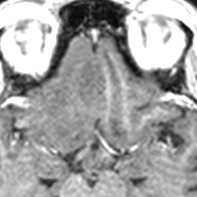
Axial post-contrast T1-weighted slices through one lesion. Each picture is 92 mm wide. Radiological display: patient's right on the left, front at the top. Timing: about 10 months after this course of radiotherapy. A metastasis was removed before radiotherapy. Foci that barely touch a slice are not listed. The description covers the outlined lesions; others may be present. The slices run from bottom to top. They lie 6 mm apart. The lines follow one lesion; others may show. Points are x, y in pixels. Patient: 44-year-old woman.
Slice 1: the lesion has no outline here.
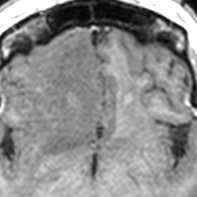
Slice 2: 6 × 4 mm, faint, (73, 99).
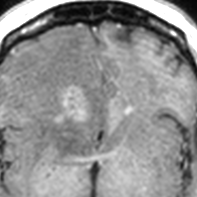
Slice 3: 22 × 18 mm, (73, 102).
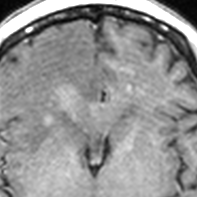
Slice 4: 17 × 12 mm, (70, 100).
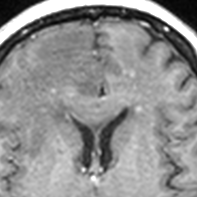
Slice 5: 8 × 8 mm, faint, (69, 94).
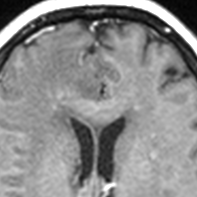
Slice 6: 5 × 4 mm, faint, (61, 94).
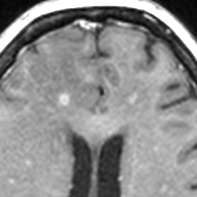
Slice 7: 9 × 7 mm, (63, 98).
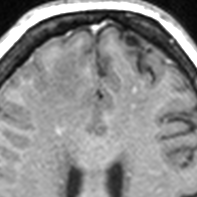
Slice 8: the lesion has no outline here.
The images show an enhancing metastasis in the right cerebral hemisphere. It measures 22 × 18 mm in the axial plane and 35 mm in total height, with a volume of 3.2 mL.